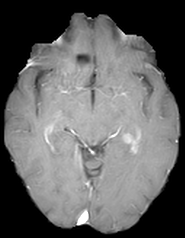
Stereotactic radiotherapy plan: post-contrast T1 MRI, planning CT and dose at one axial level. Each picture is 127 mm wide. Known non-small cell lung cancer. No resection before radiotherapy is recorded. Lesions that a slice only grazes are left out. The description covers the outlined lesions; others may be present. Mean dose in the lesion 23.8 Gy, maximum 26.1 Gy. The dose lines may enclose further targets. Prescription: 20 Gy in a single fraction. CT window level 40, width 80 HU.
A poorly enhancing lesion, 9 × 8 mm, lies in the left temporal lobe.
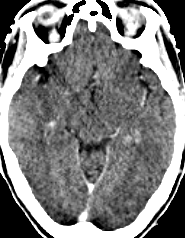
Planning CT at the same level.
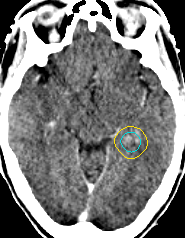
CT with isodose lines: the cyan line is the prescription dose and the yellow line half of it.
On this slice all or nearly all of the lesion lies inside the prescription line. The prescription dose covers 93% of the lesion's volume. The half-dose line encloses 22 × 22 mm on this slice.